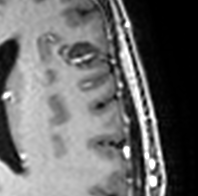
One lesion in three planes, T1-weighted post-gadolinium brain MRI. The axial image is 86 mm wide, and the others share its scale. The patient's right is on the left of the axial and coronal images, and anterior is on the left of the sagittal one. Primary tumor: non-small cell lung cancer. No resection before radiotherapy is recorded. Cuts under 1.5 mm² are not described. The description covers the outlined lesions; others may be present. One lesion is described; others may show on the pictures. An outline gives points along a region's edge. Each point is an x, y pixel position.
Axial: 9 × 4 mm, outline 90,53 93,57 83,64 72,61 76,57 82,57.
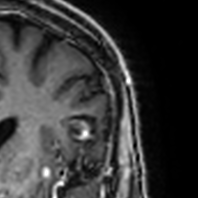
Coronal: 9 × 7 mm, outline 79,121 85,121 90,126 90,137 84,142 74,138 81,132 76,128.
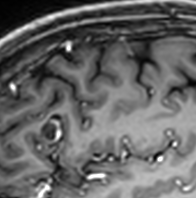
Sagittal: 9 × 5 mm, outline 54,121 58,121 63,126 62,135 58,142 52,141 55,136 56,133 55,131 56,128 53,124.
- There is a metastatic lesion in the left frontal lobe.
- Overall size: 9 × 4 mm axially, 9 mm craniocaudally; volume 0.14 mL.